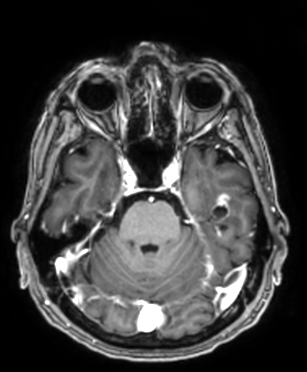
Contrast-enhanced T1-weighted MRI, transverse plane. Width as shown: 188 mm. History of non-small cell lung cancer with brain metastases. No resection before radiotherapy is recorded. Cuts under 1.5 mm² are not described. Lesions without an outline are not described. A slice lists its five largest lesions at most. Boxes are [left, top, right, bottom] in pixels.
Findings: An enhancing metastasis in the left temporal lobe measures 19 × 14 mm. A necrotic, non-enhancing core lies within it. In the picture: box [210, 192, 231, 221].
Impression: Metastatic lesion in the left temporal lobe.